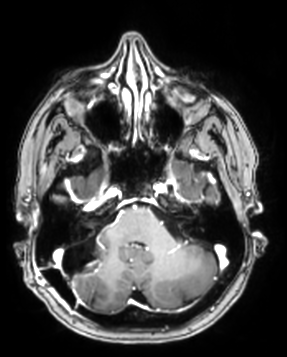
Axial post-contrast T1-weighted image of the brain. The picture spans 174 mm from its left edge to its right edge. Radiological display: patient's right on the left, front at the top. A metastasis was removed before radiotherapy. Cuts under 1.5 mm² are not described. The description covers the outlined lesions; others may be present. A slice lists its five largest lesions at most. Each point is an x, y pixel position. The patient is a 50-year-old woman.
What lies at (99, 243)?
Enhancing tissue at the operated site over the right cerebellar hemisphere measures 24 mm from end to end in two parts.